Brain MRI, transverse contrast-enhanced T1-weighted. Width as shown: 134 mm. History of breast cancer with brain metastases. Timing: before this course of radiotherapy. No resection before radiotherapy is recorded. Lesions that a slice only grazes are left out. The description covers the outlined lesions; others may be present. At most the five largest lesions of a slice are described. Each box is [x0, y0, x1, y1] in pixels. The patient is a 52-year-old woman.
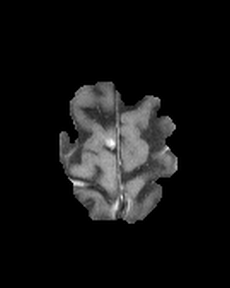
Findings: A metastasis, 8 × 8 mm, lies at the surface of the paramedian frontal region. In the picture: box [104, 136, 118, 149].
Impression: Enhancing metastasis at the surface of the paramedian frontal region.